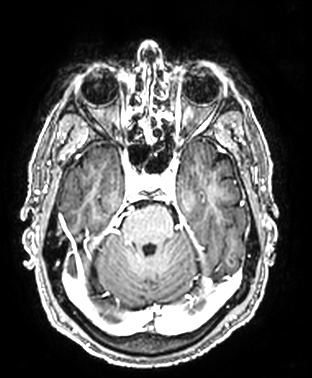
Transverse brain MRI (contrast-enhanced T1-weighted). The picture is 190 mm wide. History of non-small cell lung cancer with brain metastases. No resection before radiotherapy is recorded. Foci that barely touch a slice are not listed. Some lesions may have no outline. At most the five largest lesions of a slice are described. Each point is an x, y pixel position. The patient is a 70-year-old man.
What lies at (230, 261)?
In the left temporal lobe there is a ring-enhancing lesion, 8 × 8 mm. It has a non-enhancing center.
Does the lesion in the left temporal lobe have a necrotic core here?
Yes, a necrotic core is outlined in it.
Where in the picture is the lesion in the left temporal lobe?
(230, 261).